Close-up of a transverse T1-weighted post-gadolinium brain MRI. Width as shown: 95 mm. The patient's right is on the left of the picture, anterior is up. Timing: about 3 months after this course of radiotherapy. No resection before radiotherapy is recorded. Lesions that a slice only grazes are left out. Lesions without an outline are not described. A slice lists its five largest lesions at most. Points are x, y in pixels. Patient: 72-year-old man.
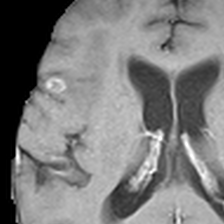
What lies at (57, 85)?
An enhancing lesion, 9 × 7 mm, lies in the right frontal lobe.
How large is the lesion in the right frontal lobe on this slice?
About 9 × 7 mm.